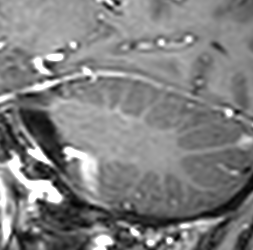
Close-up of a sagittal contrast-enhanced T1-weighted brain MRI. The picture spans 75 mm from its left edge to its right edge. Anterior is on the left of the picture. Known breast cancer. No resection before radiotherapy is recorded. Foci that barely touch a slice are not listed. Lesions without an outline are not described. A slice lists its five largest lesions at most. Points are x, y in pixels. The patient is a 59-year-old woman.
- At the surface of the left cerebellar hemisphere there is an enhancing lesion, 14 × 8 mm. Position: (87, 169).
- In the left cerebellar hemisphere there is a metastasis, 7 × 6 mm in the part shown. Position: (244, 143).